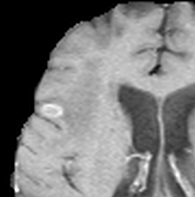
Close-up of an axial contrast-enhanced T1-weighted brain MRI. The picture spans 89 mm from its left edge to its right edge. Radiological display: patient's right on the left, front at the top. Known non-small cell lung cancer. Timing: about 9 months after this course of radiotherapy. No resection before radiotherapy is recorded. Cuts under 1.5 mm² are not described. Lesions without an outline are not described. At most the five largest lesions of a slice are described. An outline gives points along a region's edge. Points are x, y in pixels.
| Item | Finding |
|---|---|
| Lesion 1 | enhancing metastasis in the right frontal lobe, 11 × 8 mm; outline 44,104 60,104 64,116 45,117 40,113 |